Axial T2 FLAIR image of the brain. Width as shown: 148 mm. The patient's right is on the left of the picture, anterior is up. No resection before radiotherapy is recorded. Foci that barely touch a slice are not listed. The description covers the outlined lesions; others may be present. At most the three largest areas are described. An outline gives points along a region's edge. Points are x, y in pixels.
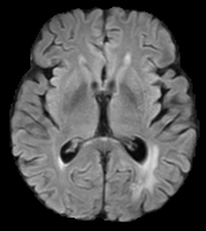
Findings: An area of bright signal 40 × 17 mm across, edema or treatment change, touches no outlined lesion on this slice. Extent of the bright signal: outline 154,147 158,147 160,151 160,159 158,165 153,171 153,174 158,179 158,182 154,185 152,192 145,189 139,196 134,198 133,197 134,190 140,184 140,183 134,177 138,168 142,167 147,162 148,153.